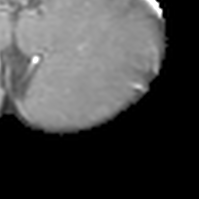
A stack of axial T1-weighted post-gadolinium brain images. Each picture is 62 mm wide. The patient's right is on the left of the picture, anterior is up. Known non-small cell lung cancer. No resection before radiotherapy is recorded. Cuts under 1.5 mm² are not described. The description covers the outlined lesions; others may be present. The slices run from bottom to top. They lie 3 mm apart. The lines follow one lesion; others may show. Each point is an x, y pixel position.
Slice 1: the lesion has no outline here.
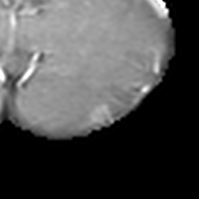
Slice 2: 7 × 6 mm, faint, (99, 112).
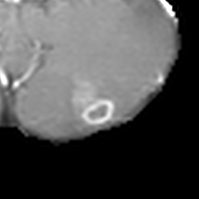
Slice 3: 16 × 12 mm, (86, 101).
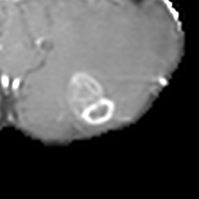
Slice 4: 19 × 13 mm, (87, 97).
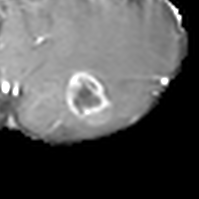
Slice 5: 20 × 13 mm, with a necrotic core, (85, 95).
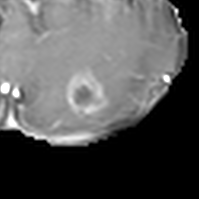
Slice 6: 16 × 15 mm, with a necrotic core, (85, 95).
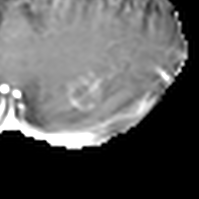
Slice 7: 13 × 11 mm, faint, (83, 93).
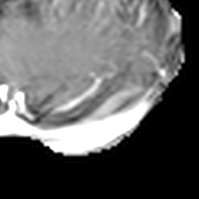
Slice 8: the lesion has no outline here.
The images show a metastatic lesion in the left cerebellar hemisphere. Overall size: 20 × 13 mm axially, 18 mm craniocaudally; volume 2.3 mL. About 12% of the lesion is necrotic.